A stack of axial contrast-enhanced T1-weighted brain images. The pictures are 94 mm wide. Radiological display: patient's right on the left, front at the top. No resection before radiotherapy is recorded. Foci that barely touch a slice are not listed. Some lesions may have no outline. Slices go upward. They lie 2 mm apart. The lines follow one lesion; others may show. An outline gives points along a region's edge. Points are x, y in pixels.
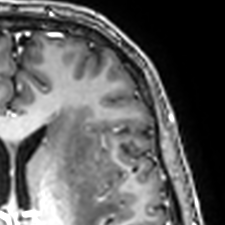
Slice 1: the lesion has no outline here.
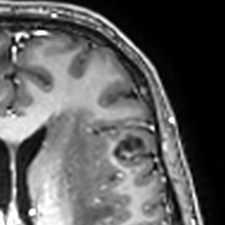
Slice 2: 10 × 9 mm, with a necrotic core, outline (126, 138) (135, 138) (143, 148) (130, 159) (121, 156) (121, 141).
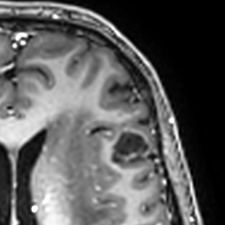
Slice 3: 12 × 9 mm, with a necrotic core, outline (126, 138) (133, 138) (139, 142) (137, 148) (140, 154) (135, 159) (123, 162) (117, 159) (116, 151).
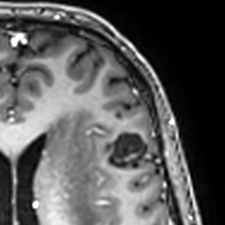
Slice 4: 15 × 11 mm, with a necrotic core, outline (125, 135) (134, 135) (139, 139) (140, 149) (138, 156) (127, 164) (117, 163) (124, 155) (121, 155) (114, 161) (110, 161) (116, 151) (113, 145) (119, 138).
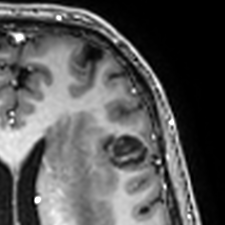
Slice 5: 12 × 11 mm, with a necrotic core, outline (126, 138) (133, 138) (143, 154) (132, 162) (119, 164) (115, 151).
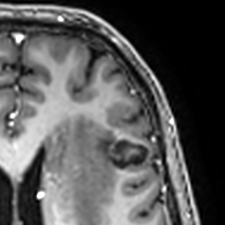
Slice 6: the lesion has no outline here.
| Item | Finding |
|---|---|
| Lesion | largely non-enhancing lesion in the left frontal lobe |
| Size | 15 × 11 mm axial, 9 mm high, 0.61 mL |
| Necrotic core | 66% |